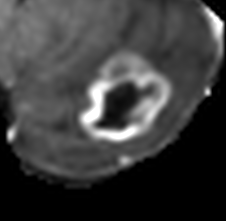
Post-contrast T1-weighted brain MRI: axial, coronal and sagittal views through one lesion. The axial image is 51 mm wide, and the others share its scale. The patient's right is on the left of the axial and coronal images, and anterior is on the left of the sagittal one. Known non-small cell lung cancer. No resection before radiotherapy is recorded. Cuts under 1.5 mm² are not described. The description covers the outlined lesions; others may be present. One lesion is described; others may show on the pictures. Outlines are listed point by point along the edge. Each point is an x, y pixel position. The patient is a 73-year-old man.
Axial: 23 × 20 mm, outline (120, 51) (143, 56) (168, 76) (171, 101) (152, 130) (114, 145) (92, 139) (78, 116) (92, 78).
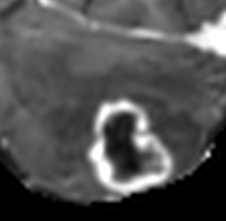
Coronal: 24 × 19 mm, outline (120, 96) (146, 107) (175, 159) (166, 182) (142, 193) (101, 188) (86, 157) (100, 102).
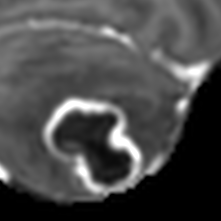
Sagittal: 25 × 19 mm, outline (68, 94) (92, 94) (126, 114) (145, 155) (130, 189) (89, 194) (47, 153) (42, 123).
Findings: The images show a metastasis in the left cerebellar hemisphere. Overall size: 23 × 20 mm axially, 23 mm craniocaudally; volume 4.5 mL. About 29% of the lesion is necrotic.